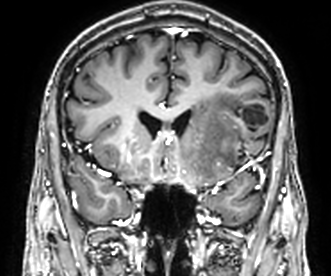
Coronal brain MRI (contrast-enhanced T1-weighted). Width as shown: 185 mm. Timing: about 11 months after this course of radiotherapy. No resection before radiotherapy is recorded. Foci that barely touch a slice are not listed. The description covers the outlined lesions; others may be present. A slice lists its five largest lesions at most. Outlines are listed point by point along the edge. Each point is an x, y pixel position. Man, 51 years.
- A faint lesion in the left cerebral hemisphere measures 13 × 9 mm in three parts. In the picture: parts at outline 227,137 230,137 229,141 231,143 237,142 238,141 237,139 240,139 242,142 239,143 237,145 230,145 228,143 223,143 222,140 and outline 222,152 225,152 227,155 223,155 and outline 228,146 236,146 235,148 228,148.
- A largely non-enhancing lesion in the left frontal lobe measures 12 × 9 mm. Position: outline 246,110 256,110 260,112 262,114 263,124 247,124 242,117.